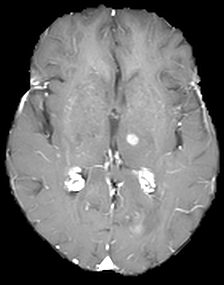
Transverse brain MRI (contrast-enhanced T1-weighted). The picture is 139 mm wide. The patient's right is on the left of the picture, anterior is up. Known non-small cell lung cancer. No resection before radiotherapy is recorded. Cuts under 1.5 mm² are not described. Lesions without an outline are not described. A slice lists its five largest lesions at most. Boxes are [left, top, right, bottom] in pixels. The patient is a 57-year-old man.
- In the left parieto-occipital region there is a faint lesion, 17 × 14 mm. Position: box [126, 212, 146, 238].
- An enhancing nodule, 9 × 8 mm, lies in the left deep gray matter. In the picture: box [126, 133, 140, 146].